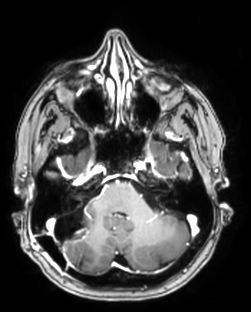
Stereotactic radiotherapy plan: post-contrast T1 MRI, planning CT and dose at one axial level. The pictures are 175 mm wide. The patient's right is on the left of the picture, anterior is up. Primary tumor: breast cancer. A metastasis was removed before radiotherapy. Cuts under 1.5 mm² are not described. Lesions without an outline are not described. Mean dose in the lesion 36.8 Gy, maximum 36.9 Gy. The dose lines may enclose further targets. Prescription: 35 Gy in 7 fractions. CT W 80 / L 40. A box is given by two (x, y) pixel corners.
Enhancing tissue at the site of surgery at the surface of the right cerebellar hemisphere measures 8 × 4 mm. In the picture: box (75, 228)-(85, 236).
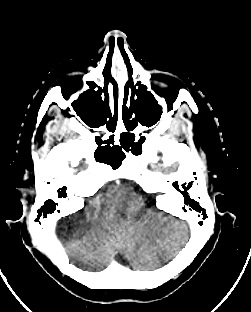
Planning CT at the same level.
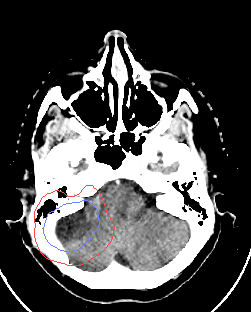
CT with isodose lines: the blue line is the prescription dose and the red line half of it.
- The prescription line encloses all or nearly all of the lesion on this slice.
- The prescription dose covers 100% of the lesion's volume.
- The prescription dose also covers another lesion over the right cerebellar hemisphere.